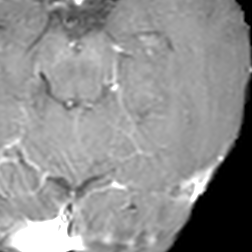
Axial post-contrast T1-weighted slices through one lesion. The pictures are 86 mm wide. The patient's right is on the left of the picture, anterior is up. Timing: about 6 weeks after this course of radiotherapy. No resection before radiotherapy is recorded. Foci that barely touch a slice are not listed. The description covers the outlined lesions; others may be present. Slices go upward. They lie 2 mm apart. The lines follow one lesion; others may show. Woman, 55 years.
Slice 1: the lesion has no outline here.
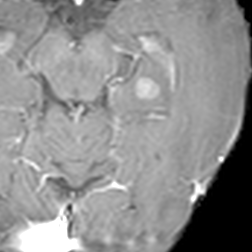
Slice 2: 9 × 8 mm.
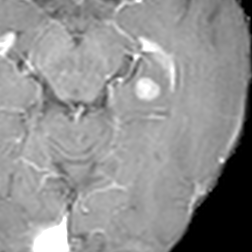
Slice 3: 10 × 8 mm.
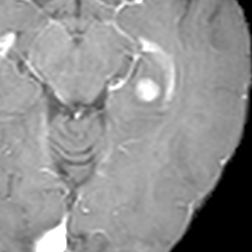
Slice 4: 10 × 9 mm.
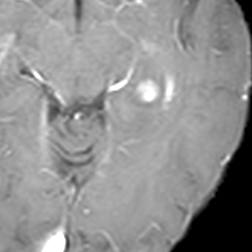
Slice 5: 9 × 8 mm.
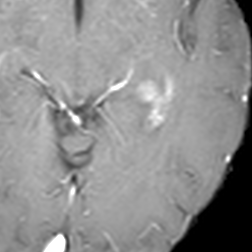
Slice 6: 8 × 7 mm.
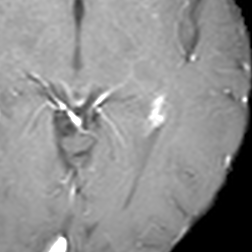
Slice 7: the lesion has no outline here.
There is an enhancing nodule in the left cerebral hemisphere. Overall size: 10 × 9 mm axially, 11 mm craniocaudally; volume 0.57 mL.